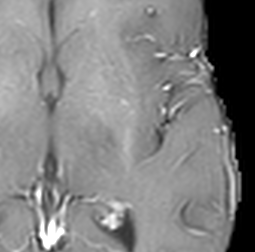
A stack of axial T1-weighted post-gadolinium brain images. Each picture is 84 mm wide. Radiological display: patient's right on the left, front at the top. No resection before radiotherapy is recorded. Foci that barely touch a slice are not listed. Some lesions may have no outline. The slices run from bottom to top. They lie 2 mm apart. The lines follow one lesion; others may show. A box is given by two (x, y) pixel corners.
Slice 1: the lesion has no outline here.
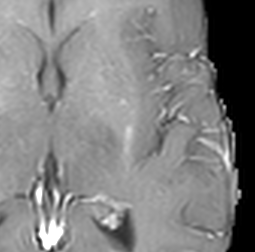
Slice 2: 7 × 5 mm, box (123, 123)-(135, 144).
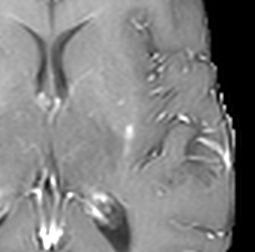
Slice 3: 7 × 5 mm, box (123, 123)-(135, 144).
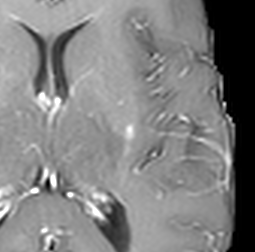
Slice 4: 6 × 5 mm, box (123, 123)-(135, 141).
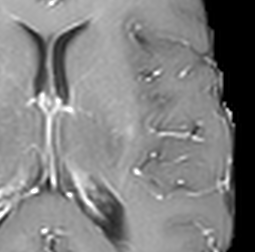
Slice 5: 5 mm, faint, box (126, 126)-(135, 140).
There is an enhancing metastasis in the left deep gray matter. Overall size: 7 × 5 mm axially, 8 mm craniocaudally; volume 0.15 mL.